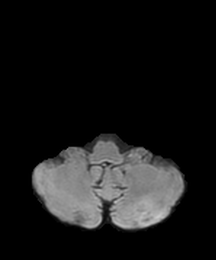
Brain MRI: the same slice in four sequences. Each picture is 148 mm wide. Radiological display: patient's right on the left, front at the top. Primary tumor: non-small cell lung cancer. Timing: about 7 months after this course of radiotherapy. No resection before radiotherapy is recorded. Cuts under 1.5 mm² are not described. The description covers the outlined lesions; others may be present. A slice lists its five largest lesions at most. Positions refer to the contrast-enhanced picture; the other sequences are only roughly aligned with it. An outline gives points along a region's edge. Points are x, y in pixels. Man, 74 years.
FLAIR image.
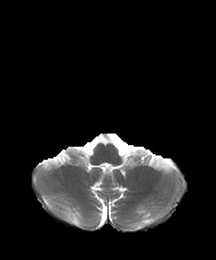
T2-weighted image.
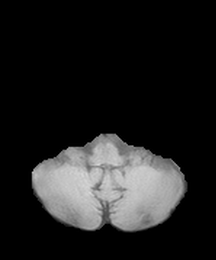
Pre-contrast T1-weighted image.
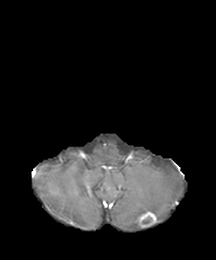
Post-contrast T1-weighted image.
Findings: In the left cerebellar hemisphere there is a metastatic lesion, 13 × 11 mm. Bright T2/FLAIR signal (edema or treatment change) of 8 × 4 mm is outlined beside it. In the picture: outline (148, 211) (153, 211) (157, 215) (157, 221) (149, 227) (142, 227) (139, 223) (139, 219) (144, 212).
Impression: Enhancing lesion in the left cerebellar hemisphere.